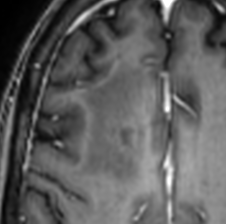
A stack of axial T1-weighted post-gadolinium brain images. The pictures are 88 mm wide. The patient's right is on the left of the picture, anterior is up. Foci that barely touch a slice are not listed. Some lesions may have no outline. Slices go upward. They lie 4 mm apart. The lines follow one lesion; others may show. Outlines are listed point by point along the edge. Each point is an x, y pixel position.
Slice 1: the lesion has no outline here.
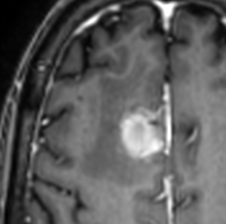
Slice 2: 22 × 16 mm, outline 138,107 157,114 152,124 163,141 150,163 133,158 125,150 120,137 120,115.
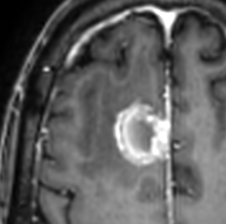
Slice 3: 24 × 22 mm, with a necrotic core, outline 134,103 150,107 170,127 165,154 145,167 127,160 113,137 118,114.
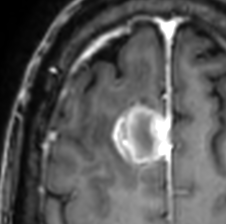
Slice 4: 29 × 23 mm, with a necrotic core, outline 131,101 159,113 170,127 170,154 146,175 120,155 111,139 121,108.
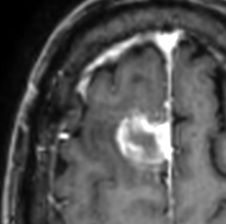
Slice 5: 25 × 20 mm, with a necrotic core, outline 132,107 166,126 169,156 157,166 125,158 115,140 125,113.
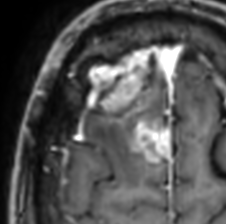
Slice 6: 18 × 16 mm, outline 157,118 166,131 169,154 155,164 147,161 142,154 133,153 130,150 130,141 135,135 135,126 139,122 148,126.
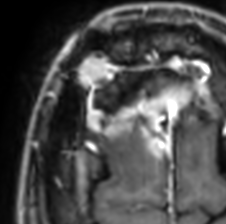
Slice 7: 16 × 7 mm, outline 141,125 145,125 165,142 166,157 164,160 157,161 151,156 140,131.
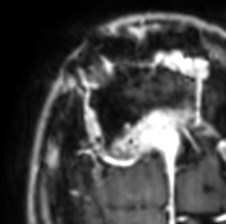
Slice 8: the lesion has no outline here.
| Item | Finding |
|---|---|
| Lesion | enhancing lesion in the right frontal lobe |
| Size | 29 × 23 mm axial, 26 mm high, 6.7 mL |
| Necrotic core | 16% |